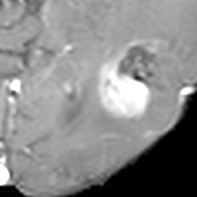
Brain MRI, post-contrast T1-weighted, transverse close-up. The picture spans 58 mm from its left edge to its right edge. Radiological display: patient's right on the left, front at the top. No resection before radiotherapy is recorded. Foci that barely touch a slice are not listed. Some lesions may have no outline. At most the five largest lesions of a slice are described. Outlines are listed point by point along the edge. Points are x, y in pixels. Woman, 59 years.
A faint lesion, 23 × 8 mm, lies in the left cerebral hemisphere. Position: outline (133, 36) (147, 36) (151, 45) (132, 48) (123, 60) (110, 67) (104, 74) (101, 91) (96, 94) (94, 71) (97, 65) (114, 47).